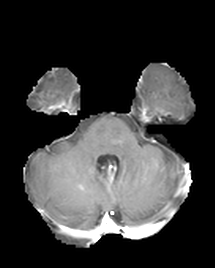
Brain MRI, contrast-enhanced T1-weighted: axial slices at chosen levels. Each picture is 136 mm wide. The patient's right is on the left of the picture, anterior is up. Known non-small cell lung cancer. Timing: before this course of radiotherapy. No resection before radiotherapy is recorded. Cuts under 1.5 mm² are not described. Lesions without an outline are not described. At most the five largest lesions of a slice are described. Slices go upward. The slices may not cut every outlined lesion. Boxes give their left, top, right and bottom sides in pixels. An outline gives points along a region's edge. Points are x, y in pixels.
Slice 1: Faint lesion in the right cerebellar hemisphere, 5 × 4 mm, (81, 187).
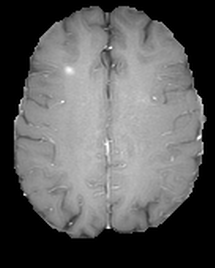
Slice 2: Enhancing nodule in the right frontal lobe, 9 × 7 mm.
- The exam shows two outlined metastases, 0.46 mL in all.
- The largest by volume, 9 × 7 mm, is in the right frontal lobe.
- Supratentorial: one; infratentorial: one.